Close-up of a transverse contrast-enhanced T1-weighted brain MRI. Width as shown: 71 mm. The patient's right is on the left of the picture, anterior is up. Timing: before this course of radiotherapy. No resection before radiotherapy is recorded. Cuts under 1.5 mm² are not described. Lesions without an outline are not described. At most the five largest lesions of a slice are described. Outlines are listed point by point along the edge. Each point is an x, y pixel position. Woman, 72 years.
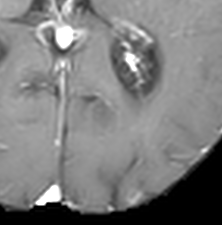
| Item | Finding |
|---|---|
| Lesion 1 | metastatic lesion in the left parieto-occipital region, 10 × 8 mm; outline 100,96 106,97 115,108 114,120 103,128 92,118 93,102 |